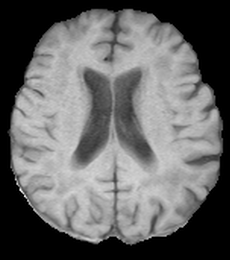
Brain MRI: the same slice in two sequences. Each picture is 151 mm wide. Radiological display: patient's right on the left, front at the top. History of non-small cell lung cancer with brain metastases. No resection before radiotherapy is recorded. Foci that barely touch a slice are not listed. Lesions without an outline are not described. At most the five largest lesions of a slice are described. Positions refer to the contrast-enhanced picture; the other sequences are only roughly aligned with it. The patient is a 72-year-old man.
Pre-contrast T1-weighted image.
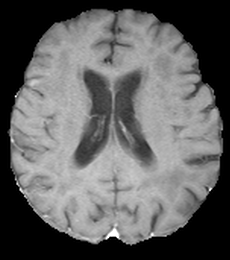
T1-weighted post-gadolinium image.
{"lesion 1": "metastasis in the right frontal lobe, 6 × 4 mm"}